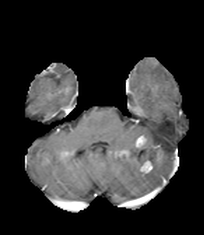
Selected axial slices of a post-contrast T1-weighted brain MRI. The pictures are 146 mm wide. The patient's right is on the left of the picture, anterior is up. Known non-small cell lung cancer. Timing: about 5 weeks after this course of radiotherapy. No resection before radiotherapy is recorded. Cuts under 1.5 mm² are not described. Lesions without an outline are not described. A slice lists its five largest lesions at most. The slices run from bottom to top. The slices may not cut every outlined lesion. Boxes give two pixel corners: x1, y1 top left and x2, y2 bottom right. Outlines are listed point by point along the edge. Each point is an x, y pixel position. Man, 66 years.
Slice 1: Enhancing mass in the left cerebellar hemisphere, 30 × 11 mm in two parts.
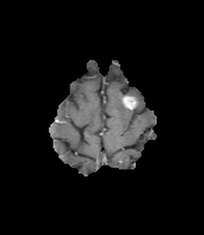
Slice 2: Enhancing lesion in the left frontal region, 14 × 11 mm.
- Two metastases are outlined on this exam, with a total volume of 3.0 mL.
- The largest by volume, 30 × 11 mm, is in the left cerebellar hemisphere.
- Supratentorial: one; infratentorial: one.